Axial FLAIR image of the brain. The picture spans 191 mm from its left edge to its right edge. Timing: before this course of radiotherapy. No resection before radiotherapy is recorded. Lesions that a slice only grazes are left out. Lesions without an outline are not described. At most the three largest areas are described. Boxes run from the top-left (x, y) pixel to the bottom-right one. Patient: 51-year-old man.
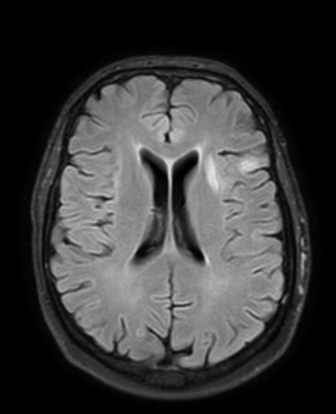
Edema of 25 × 15 mm is seen at this level, with no outlined lesion in it. Extent of the bright signal: box (203, 154) to (233, 196). Edema of 15 × 10 mm is seen at this level, with no outlined lesion in it. Extent of the bright signal: box (237, 156) to (261, 176).